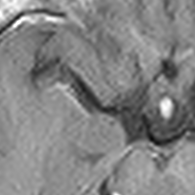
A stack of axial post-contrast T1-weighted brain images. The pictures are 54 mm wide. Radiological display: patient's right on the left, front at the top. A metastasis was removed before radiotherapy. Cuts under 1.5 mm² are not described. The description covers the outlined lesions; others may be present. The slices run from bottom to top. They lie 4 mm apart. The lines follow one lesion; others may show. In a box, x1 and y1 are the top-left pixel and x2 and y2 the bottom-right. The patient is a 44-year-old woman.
Slice 1: the lesion has no outline here.
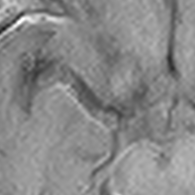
Slice 2: 11 × 7 mm, faint, box x1=106 y1=67 x2=132 y2=100.
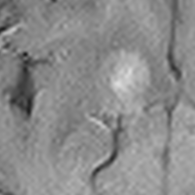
Slice 3: 16 × 13 mm, box x1=103 y1=50 x2=150 y2=103.
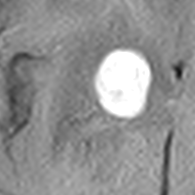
Slice 4: 22 × 19 mm, box x1=88 y1=45 x2=154 y2=118.
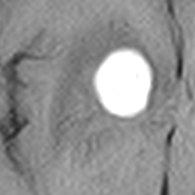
Slice 5: 22 × 19 mm, box x1=92 y1=45 x2=154 y2=118.
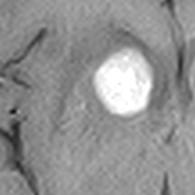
Slice 6: 21 × 20 mm, box x1=92 y1=45 x2=161 y2=118.
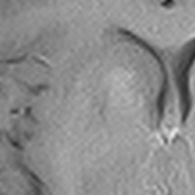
Slice 7: 16 × 15 mm, faint, box x1=97 y1=63 x2=150 y2=114.
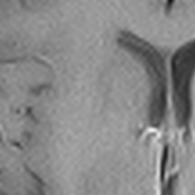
Slice 8: the lesion has no outline here.
There is an enhancing lesion in the right cerebral hemisphere. It measures 22 × 19 mm in the axial plane and 24 mm in total height, with a volume of 5.2 mL.